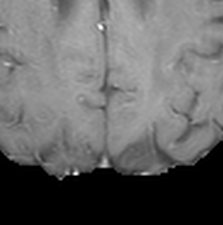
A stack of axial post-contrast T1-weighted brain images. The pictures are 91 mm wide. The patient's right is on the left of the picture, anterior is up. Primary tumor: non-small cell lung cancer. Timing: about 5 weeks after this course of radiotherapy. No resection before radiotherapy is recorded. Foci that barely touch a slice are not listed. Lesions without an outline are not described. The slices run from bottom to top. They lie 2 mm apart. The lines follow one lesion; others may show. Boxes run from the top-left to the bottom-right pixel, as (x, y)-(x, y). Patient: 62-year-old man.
Slice 1: the lesion has no outline here.
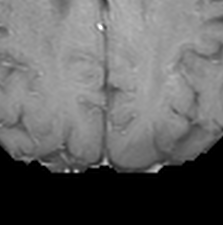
Slice 2: 9 × 5 mm, faint, box (163, 73)-(179, 92).
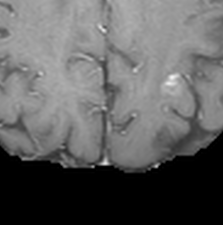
Slice 3: 11 × 9 mm, faint, box (158, 72)-(183, 97).
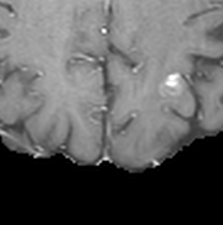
Slice 4: 12 × 8 mm, box (158, 72)-(185, 97).
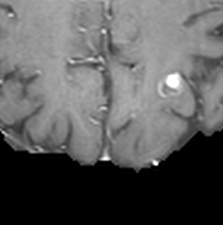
Slice 5: 12 × 10 mm, with a necrotic core, box (158, 72)-(183, 97).
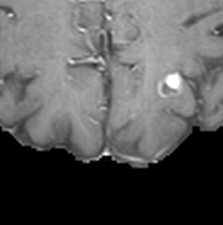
Slice 6: 13 × 10 mm, with a necrotic core, box (158, 72)-(185, 97).
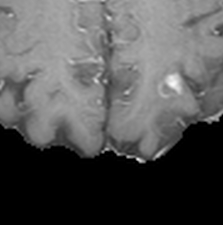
Slice 7: 12 × 11 mm, with a necrotic core, box (158, 72)-(183, 100).
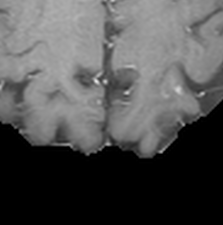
Slice 8: 10 × 8 mm, faint, box (160, 80)-(185, 99).
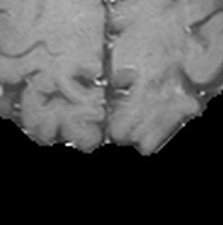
Slice 9: 4 mm, faint, box (173, 85)-(183, 95).
Findings: There is an enhancing metastasis in the left parietal lobe. It measures 13 × 10 mm in the axial plane and 15 mm in total height, with a volume of 1.0 mL. The non-enhancing core makes up 14% of its volume.